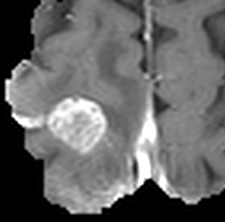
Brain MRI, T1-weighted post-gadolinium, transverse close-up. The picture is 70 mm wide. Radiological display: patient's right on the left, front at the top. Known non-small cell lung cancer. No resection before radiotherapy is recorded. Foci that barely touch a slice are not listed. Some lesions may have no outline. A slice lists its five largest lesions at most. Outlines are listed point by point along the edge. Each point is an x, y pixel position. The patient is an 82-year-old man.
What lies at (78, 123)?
A metastasis in the right frontoparietal region measures 19 × 17 mm. A necrotic, non-enhancing core lies within it.
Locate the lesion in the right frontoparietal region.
Outline 65,97 90,97 110,119 87,155 45,133 50,107.